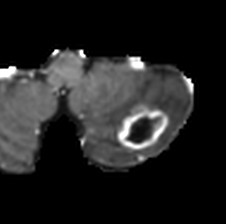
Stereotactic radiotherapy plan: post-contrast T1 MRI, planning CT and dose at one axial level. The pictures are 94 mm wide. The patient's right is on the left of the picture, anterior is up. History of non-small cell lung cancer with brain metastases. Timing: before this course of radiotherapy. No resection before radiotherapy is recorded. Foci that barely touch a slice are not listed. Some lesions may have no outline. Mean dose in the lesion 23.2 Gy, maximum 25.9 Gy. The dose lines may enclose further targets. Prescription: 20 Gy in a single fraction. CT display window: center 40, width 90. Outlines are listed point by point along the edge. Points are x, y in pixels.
An enhancing mass, 24 × 18 mm, lies in the left cerebellar hemisphere. It enhances as a rim around a necrotic center. Position: outline 136,104 160,108 171,121 154,147 132,152 117,142 116,132.
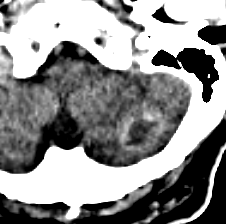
Planning CT at the same level.
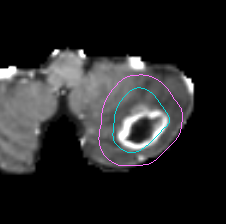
MRI with isodose lines: the cyan line is the prescription dose and the magenta line half of it.
{"prescription line": "encloses all or nearly all of the lesion on this slice", "covered by the prescription dose": "88% of the volume", "half-dose region": "39 × 34 mm"}